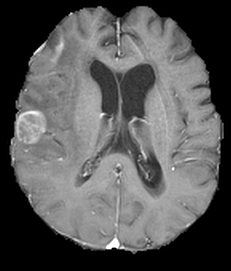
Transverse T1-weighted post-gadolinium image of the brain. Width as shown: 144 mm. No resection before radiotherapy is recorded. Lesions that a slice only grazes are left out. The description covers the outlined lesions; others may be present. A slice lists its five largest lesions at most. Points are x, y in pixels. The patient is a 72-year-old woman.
A metastasis, 23 × 20 mm, lies in the right frontoparietal region. A small part of it does not enhance. Position: (31, 124). A poorly enhancing lesion, 31 × 16 mm, lies in the right frontal lobe. In the picture: (50, 53). A metastatic lesion in the left parieto-occipital region measures 9 × 8 mm. Position: (137, 206).